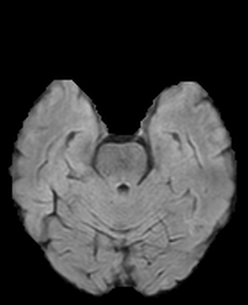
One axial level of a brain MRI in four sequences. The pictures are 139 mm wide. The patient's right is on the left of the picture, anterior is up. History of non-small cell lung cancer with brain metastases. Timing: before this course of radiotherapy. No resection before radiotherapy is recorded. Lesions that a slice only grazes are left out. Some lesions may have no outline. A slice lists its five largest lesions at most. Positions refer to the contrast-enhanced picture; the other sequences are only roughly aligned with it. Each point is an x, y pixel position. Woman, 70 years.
FLAIR image.
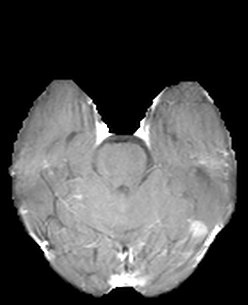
T1-weighted post-gadolinium image.
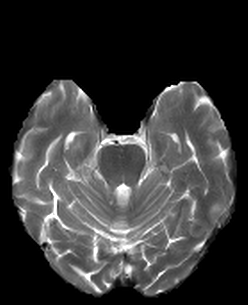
T2-weighted image.
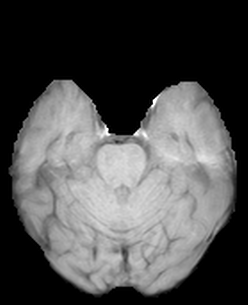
Unenhanced T1-weighted image.
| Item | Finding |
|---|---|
| Lesion 1 | enhancing lesion near the tentorium on the left, 15 × 10 mm, no edema outlined; (198, 229) |